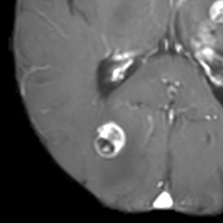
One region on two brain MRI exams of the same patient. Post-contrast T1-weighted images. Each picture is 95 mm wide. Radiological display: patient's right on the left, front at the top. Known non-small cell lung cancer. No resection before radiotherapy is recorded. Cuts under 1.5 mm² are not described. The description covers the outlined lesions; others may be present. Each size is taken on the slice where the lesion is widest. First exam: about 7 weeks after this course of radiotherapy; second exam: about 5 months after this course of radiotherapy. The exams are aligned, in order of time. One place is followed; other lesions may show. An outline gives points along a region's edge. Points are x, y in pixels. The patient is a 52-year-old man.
First exam: 17 × 14 mm, 2.2 mL, outline (106, 123) (121, 126) (126, 134) (126, 143) (116, 158) (100, 158) (93, 151) (97, 128).
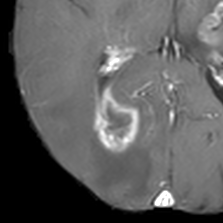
Second exam: 32 × 14 mm, 6.0 mL, outline (105, 86) (114, 89) (114, 95) (124, 107) (140, 113) (140, 129) (130, 149) (122, 154) (110, 154) (95, 139) (93, 110).
Findings: The images follow a lesion in the right parieto-occipital region. On the second exam, it increased from 17 to 32 mm.
Impression: Larger lesion in the right parieto-occipital region.